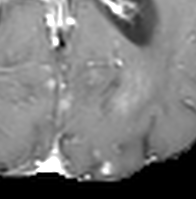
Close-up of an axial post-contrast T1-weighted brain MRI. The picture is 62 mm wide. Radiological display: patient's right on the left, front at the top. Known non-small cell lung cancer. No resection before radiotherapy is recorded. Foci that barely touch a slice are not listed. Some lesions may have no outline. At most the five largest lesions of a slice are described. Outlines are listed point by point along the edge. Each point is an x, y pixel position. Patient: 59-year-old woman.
{"lesion 1": "enhancing lesion at the surface of the left occipital region, 5 × 5 mm; outline (105, 158) (116, 166) (111, 176) (102, 174) (98, 168)"}